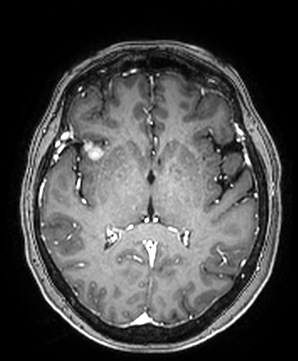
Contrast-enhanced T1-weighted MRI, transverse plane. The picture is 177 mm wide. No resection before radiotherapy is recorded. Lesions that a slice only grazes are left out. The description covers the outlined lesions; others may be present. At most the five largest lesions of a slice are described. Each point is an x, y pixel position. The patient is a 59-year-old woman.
- A metastasis in the right fronto-insular region measures 16 × 11 mm. In the picture: (93, 152).